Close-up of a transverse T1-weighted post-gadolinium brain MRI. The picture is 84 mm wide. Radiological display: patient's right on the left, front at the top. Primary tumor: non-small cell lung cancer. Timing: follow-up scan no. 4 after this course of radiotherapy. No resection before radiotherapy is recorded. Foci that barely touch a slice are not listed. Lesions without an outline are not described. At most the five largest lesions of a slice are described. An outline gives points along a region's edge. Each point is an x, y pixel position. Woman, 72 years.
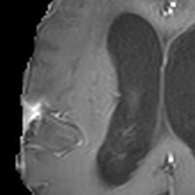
- A metastasis, 11 × 9 mm, lies in the right frontoparietal region. Location in the picture: outline 31,101 40,101 43,104 44,112 36,120 26,122 25,104.